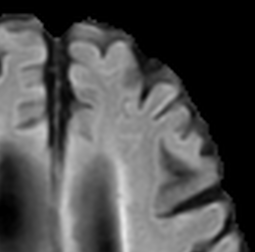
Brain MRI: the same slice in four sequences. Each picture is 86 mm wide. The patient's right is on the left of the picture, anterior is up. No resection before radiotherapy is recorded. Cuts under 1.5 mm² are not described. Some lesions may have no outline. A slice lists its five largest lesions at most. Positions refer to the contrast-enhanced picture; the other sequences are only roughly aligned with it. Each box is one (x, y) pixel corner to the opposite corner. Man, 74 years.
T2 FLAIR image.
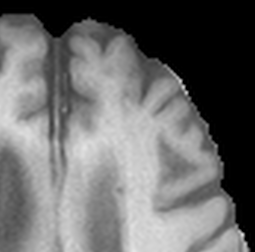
Unenhanced T1-weighted image.
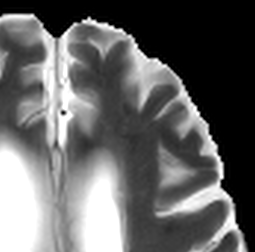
T2-weighted image.
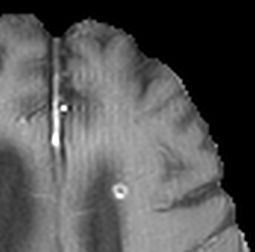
Contrast-enhanced T1-weighted image.
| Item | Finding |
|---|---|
| Lesion 1 | enhancing metastasis in the left frontal lobe, 6 × 6 mm, edema 14 × 2 mm beside it; box (111, 182) to (129, 200) |